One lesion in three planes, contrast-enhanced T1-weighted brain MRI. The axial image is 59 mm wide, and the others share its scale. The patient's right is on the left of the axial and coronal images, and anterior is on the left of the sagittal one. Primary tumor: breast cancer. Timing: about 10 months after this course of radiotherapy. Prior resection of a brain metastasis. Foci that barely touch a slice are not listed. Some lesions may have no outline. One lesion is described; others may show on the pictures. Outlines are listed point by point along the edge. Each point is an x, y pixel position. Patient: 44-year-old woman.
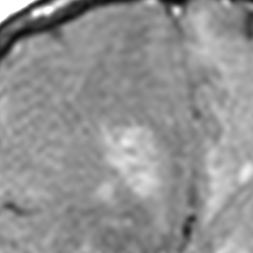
Axial: 21 × 19 mm, outline 119,122 143,123 152,132 166,164 166,180 150,197 121,191 118,203 107,209 97,198 97,185 108,171 100,130.
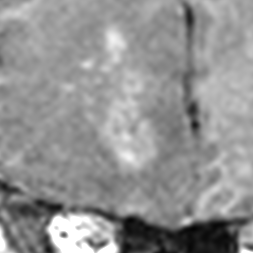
Coronal: 36 × 14 mm, outline 108,23 127,35 123,68 143,80 145,107 157,129 157,163 138,174 119,169 97,134 97,116 121,78 101,68 101,31.
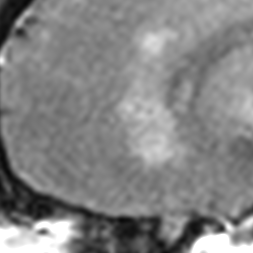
Sagittal: 34 × 19 mm, outline 143,28 167,28 174,34 160,63 145,78 178,115 179,128 191,147 179,164 163,170 142,170 127,159 118,120 118,104 140,75 135,36.
The images show an enhancing metastasis in the right cerebral hemisphere. It measures 21 × 19 mm in the axial plane and 35 mm in total height, with a volume of 3.2 mL.